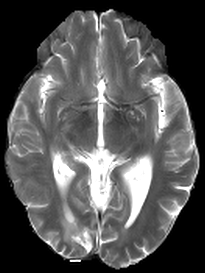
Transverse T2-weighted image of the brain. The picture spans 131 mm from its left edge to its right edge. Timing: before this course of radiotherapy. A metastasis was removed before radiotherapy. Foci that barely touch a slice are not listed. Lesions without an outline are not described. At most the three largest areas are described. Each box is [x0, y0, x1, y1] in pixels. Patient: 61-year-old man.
Bright signal of 20 × 14 mm, edema or treatment change, lies around the site of surgery in the right occipital lobe. Extent of the bright signal: box [60, 215, 81, 245].